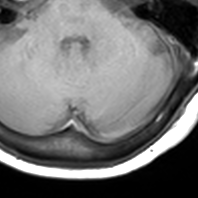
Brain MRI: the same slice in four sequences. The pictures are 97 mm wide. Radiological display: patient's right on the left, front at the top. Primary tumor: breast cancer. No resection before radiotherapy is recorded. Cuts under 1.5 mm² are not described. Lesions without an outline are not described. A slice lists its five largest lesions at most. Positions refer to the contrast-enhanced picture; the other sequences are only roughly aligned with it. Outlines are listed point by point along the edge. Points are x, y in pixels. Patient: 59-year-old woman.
Unenhanced T1-weighted image.
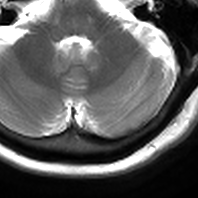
T2-weighted image.
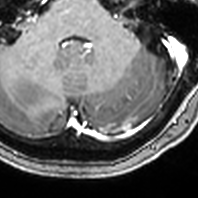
Contrast-enhanced T1-weighted image.
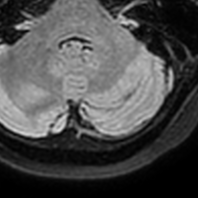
FLAIR image.
Findings: A metastatic lesion in the left cerebellar hemisphere measures 20 × 7 mm. Location in the picture: outline 127,117 136,117 138,119 137,124 128,130 116,134 102,134 99,131 101,126 107,123 120,121.
Impression: Enhancing metastasis in the left cerebellar hemisphere.